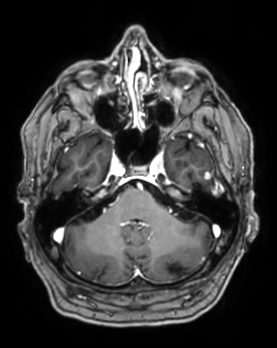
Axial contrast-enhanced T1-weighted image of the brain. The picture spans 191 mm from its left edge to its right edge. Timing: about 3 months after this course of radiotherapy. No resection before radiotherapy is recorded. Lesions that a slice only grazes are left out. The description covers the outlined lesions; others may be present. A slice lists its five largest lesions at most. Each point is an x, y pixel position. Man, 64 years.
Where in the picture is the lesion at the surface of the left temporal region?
(207, 175).
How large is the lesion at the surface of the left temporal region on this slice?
About 7 × 7 mm.